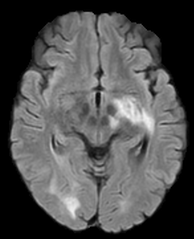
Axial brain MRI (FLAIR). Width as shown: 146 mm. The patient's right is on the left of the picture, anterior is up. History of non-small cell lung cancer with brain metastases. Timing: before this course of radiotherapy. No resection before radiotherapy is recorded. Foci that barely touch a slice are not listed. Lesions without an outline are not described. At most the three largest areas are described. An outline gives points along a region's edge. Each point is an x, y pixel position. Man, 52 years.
Findings: Edema of 42 × 28 mm is seen at this level, with no outlined lesion in it. Extent of the bright signal: outline (125, 96) (134, 97) (155, 118) (155, 134) (154, 135) (150, 135) (148, 133) (146, 127) (143, 123) (137, 127) (134, 127) (128, 121) (128, 119) (125, 117) (121, 117) (120, 118) (117, 128) (114, 129) (111, 127) (111, 124) (107, 117) (108, 114) (113, 116) (118, 110) (114, 105) (112, 99) (113, 97) (119, 99). An area of bright signal 15 × 11 mm across, edema or treatment change, touches no outlined lesion on this slice. Extent of the bright signal: outline (66, 199) (78, 199) (80, 202) (75, 217) (71, 216) (71, 213) (65, 206).